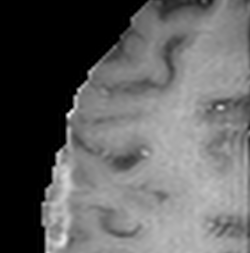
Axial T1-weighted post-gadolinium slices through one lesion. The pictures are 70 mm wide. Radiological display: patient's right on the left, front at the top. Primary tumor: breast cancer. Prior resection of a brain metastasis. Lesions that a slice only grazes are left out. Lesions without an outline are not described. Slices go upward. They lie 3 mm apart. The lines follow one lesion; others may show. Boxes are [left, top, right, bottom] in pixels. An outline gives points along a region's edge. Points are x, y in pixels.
Slice 1: the lesion has no outline here.
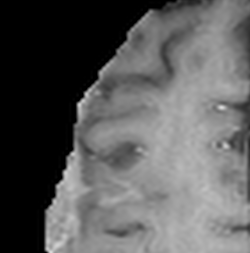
Slice 2: 12 × 6 mm, faint, box [103, 181, 141, 206].
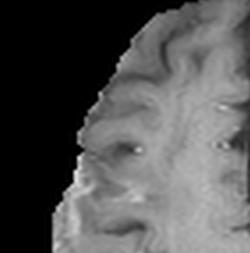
Slice 3: 12 × 7 mm, faint, box [104, 180, 145, 204].
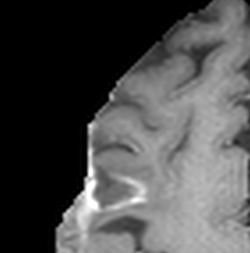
Slice 4: 18 × 13 mm, outline 99,167 109,173 140,177 148,188 148,201 113,213 92,212 88,204 88,185, except outline 125,180 134,187 133,194 126,201 118,201 103,208 92,197 92,192 102,182.
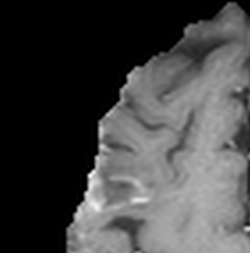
Slice 5: 20 × 13 mm, faint, box [87, 169, 157, 213].
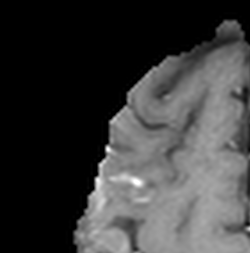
Slice 6: 19 × 12 mm, faint, box [93, 169, 156, 213].
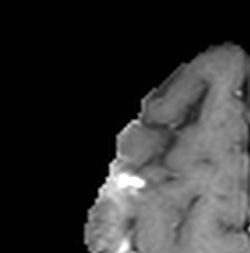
Slice 7: 12 × 8 mm, box [103, 171, 145, 199].
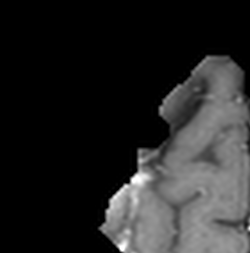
Slice 8: 4 mm, box [132, 173, 147, 184].
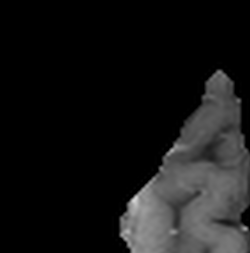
Slice 9: the lesion has no outline here.
There is enhancing tissue at the site of surgery in the right frontoparietal region. Overall size: 20 × 13 mm axially, 20 mm craniocaudally; volume 1.6 mL.